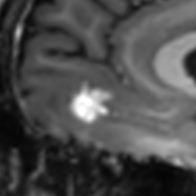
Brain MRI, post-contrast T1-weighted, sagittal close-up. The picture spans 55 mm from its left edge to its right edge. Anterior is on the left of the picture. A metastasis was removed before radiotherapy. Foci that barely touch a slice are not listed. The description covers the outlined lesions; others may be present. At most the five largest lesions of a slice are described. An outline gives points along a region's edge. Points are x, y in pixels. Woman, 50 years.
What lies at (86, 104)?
There is an enhancing lesion in the paramedian frontal region, measuring 15 × 14 mm.
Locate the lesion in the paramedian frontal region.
Outline 80,80 112,92 113,100 104,123 77,124 64,115 70,89.